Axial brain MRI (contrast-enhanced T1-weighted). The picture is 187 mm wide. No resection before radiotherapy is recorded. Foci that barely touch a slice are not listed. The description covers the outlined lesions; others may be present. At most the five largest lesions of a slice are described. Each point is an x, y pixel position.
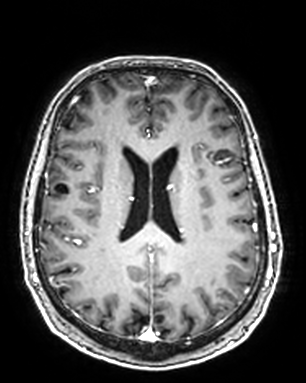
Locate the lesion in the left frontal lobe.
(226, 160).
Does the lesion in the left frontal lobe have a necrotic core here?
No necrotic core is outlined in it.
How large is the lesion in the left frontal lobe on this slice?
About 9 × 4 mm.